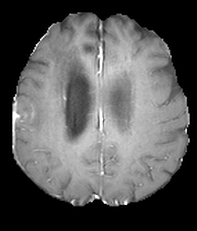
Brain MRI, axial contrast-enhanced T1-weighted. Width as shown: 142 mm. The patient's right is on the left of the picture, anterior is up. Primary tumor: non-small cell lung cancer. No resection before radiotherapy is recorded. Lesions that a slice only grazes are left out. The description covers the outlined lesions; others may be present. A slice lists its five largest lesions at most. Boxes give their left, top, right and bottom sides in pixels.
Findings: A lesion in the right frontoparietal region measures 21 × 16 mm. Its enhancement is faint at this level. In the picture: box left=15, top=96, right=36, bottom=123.
Impression: Lesion in the right frontoparietal region.